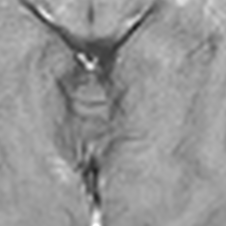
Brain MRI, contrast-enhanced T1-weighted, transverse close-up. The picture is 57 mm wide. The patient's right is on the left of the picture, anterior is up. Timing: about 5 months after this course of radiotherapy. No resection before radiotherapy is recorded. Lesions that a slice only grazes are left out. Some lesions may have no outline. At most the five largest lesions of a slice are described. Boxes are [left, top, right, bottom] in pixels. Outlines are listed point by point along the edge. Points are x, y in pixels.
Findings: A lesion, 8 × 5 mm, lies near the tentorium on the right. It barely stands out from the surrounding brain here. In the picture: outline 55,157 61,157 73,169 74,177 70,183 63,184 50,171 50,162. A metastasis in the left cerebral hemisphere measures 4 mm in the part shown. Position: box [173, 0, 187, 6].
Impression: Multiple brain metastases.